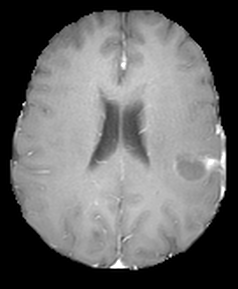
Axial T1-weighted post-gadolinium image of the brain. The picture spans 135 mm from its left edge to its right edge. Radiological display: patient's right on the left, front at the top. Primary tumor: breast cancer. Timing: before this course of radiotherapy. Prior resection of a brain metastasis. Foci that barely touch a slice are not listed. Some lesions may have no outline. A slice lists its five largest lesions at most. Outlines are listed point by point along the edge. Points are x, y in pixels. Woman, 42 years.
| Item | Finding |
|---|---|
| Lesion 1 | outlined tissue at the site of surgery in the left cerebral hemisphere, 26 × 26 mm, non-enhancing center; outline (192, 137) (213, 153) (219, 167) (204, 182) (186, 185) (176, 178) (172, 157) |